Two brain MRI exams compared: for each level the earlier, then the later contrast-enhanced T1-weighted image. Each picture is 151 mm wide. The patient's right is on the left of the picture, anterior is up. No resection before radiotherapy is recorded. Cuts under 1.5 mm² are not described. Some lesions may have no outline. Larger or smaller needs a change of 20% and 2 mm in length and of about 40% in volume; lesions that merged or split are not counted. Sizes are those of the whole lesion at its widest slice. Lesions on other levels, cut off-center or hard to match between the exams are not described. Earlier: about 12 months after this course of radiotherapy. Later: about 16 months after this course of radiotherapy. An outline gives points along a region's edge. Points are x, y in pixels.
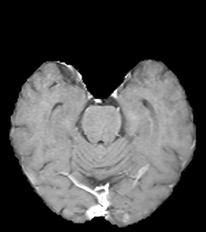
Level 1, earlier: lesion in the left occipital lobe, 7 mm, faint, outline (125, 214) (129, 215) (129, 221) (128, 222) (124, 222) (124, 215).
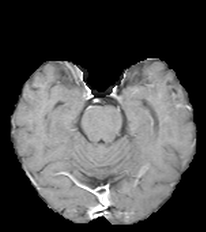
Level 1, later: the lesion in the left occipital lobe has a volume of 0.06 mL, previously 0.14 mL, outline (126, 216) (130, 217) (128, 222) (124, 221).
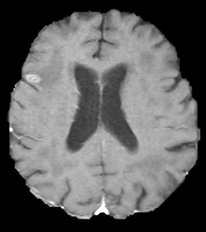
Level 2, earlier: lesion in the right frontal lobe, 12 mm, outline (29, 73) (35, 73) (41, 78) (41, 81) (39, 83) (29, 83) (26, 80) (26, 76).
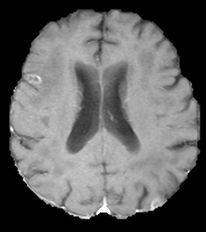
Level 2, later: the lesion in the right frontal lobe measures 14 mm, previously 12 mm (volume 0.74 to 0.73 mL), outline (28, 73) (32, 73) (35, 75) (40, 75) (43, 83) (42, 84) (31, 84) (29, 83) (26, 80) (26, 74).
{"outlined metastases": "2 earlier, 3 later", "their volume": "0.88 to 0.79 mL"}